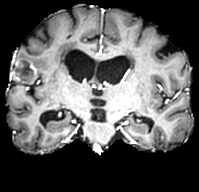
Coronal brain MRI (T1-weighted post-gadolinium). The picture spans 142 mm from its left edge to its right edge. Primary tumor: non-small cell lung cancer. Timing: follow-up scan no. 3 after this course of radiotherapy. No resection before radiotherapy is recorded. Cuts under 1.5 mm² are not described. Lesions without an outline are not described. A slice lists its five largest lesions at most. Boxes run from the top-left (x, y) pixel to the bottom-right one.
{"lesion 1": "faint lesion in the right frontoparietal region, 19 × 18 mm; box (12, 58) to (36, 81)"}